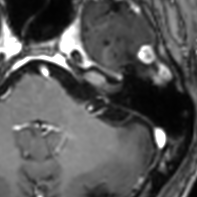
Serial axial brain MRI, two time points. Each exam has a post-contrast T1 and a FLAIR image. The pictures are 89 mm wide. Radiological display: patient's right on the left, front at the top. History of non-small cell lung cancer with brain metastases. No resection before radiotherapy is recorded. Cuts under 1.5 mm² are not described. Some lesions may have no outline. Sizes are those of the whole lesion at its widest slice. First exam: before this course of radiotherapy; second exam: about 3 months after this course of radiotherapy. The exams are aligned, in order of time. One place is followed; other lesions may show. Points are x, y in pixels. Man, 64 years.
First exam: 11 × 10 mm, 0.34 mL, (145, 54).
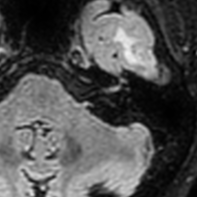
First exam, FLAIR: edema 21 × 12 mm at this level, 7.2 mL in all.
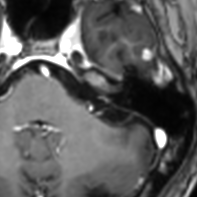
Second exam: 10 × 7 mm, 0.17 mL, (147, 54).
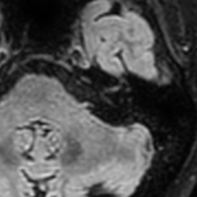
Second exam, FLAIR: no edema outlined at this level.
{"lesion": "metastasis in the left temporal lobe", "second exam": "measures 10 mm, previously 11 mm (volume 0.34 to 0.17 mL)", "edema": "decreased, 7.2 to 0 mL"}